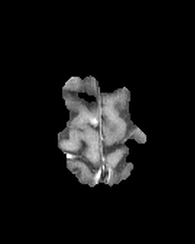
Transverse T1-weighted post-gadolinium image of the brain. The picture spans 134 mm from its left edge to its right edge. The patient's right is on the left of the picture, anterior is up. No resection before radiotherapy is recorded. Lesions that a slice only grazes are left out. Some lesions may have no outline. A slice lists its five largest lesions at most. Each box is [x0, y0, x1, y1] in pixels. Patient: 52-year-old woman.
There is an enhancing lesion at the surface of the paramedian frontal region, measuring 8 × 7 mm. In the picture: box [88, 117, 99, 126].